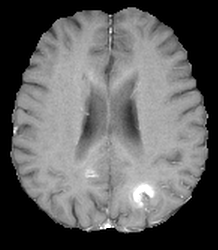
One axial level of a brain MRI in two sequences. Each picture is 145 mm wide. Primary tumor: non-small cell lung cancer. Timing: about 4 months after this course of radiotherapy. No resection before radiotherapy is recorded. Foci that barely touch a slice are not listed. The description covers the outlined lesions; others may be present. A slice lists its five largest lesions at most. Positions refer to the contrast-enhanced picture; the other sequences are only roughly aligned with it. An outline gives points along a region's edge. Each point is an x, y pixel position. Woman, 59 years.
Contrast-enhanced T1-weighted image.
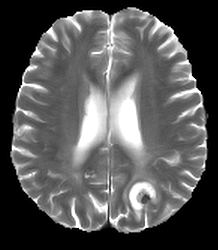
T2-weighted image.
In the right parietal lobe there is an enhancing lesion, 11 × 7 mm. Position: outline 88,168 96,171 100,178 85,178 84,172.